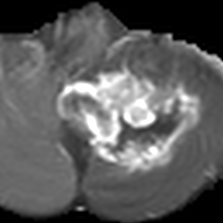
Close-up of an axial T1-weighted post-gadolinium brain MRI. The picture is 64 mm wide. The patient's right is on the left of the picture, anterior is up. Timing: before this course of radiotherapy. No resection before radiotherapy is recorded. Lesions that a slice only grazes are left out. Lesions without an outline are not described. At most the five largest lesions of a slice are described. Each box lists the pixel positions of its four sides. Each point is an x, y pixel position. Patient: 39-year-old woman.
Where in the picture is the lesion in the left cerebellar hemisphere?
Box left=57, top=63, right=204, bottom=176.
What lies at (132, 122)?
An enhancing metastasis, 42 × 33 mm, lies in the left cerebellar hemisphere. It is partly non-enhancing, probably from necrosis.
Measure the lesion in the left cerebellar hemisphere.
About 42 × 33 mm.